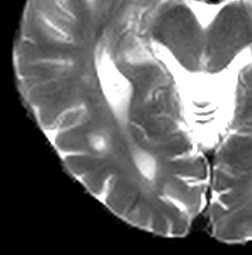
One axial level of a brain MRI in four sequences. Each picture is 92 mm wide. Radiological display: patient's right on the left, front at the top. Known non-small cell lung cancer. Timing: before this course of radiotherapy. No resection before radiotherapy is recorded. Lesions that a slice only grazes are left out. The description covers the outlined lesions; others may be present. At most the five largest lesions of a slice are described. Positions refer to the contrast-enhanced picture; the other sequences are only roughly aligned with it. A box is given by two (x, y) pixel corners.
T2-weighted image.
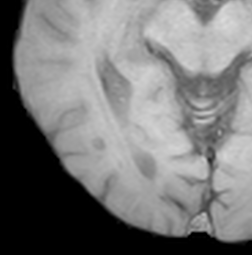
Unenhanced T1-weighted image.
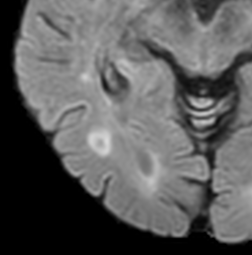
T2 FLAIR image.
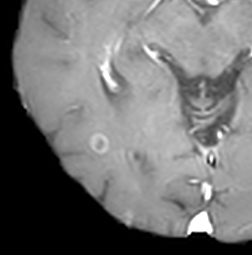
T1-weighted post-gadolinium image.
Findings: There is a poorly enhancing lesion in the right temporo-occipital region, measuring 9 × 7 mm. T2/FLAIR-bright signal around it, in keeping with edema, spans 12 × 8 mm. In the picture: box (89, 133)-(109, 155).
Impression: Lesion in the right temporo-occipital region.